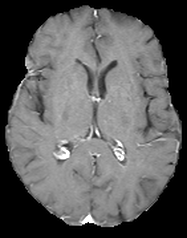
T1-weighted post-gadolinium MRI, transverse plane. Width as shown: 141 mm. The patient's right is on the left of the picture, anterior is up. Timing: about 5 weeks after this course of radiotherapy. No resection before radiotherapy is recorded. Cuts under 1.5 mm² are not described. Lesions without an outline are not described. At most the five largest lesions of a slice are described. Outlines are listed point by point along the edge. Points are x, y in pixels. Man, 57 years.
In the left parieto-occipital region there is a lesion, 8 × 4 mm. Its enhancement is faint at this level. Location in the picture: outline (109, 183) (113, 183) (111, 190) (105, 191).